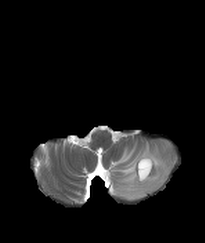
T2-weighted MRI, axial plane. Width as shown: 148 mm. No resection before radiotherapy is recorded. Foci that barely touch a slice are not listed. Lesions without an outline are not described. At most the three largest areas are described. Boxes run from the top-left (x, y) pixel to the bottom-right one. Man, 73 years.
- Edema of 55 × 41 mm surrounds a 22 × 17 mm lesion in the left cerebellar hemisphere. Extent of the bright signal: box (109, 140) to (174, 201).